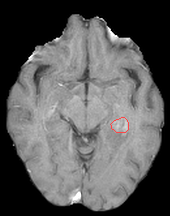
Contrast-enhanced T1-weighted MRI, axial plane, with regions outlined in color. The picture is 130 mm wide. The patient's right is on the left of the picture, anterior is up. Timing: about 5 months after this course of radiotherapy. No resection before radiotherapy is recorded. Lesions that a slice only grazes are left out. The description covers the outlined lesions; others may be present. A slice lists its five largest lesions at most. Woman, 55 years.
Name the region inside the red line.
There is a faint lesion in the left cerebral hemisphere, measuring 14 × 12 mm.